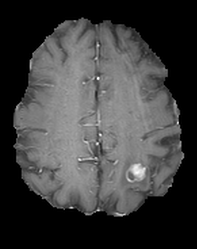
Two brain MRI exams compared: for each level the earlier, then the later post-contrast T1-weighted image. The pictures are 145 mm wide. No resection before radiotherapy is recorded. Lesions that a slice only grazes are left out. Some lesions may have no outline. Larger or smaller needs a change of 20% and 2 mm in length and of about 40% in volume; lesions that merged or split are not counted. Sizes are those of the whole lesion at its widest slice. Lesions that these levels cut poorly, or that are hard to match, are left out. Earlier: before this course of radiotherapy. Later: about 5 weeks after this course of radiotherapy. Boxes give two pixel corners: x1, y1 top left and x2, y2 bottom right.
Level 1, earlier: lesion in the left parietal lobe, 18 mm, box x1=126 y1=164 x2=146 y2=183.
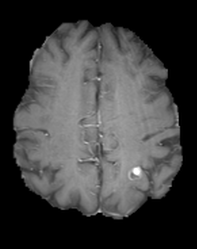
Level 1, later: the lesion in the left parietal lobe is smaller: 13 mm, previously 18 mm, box x1=128 y1=166 x2=143 y2=180.
- Outlined metastases on the whole exam: one earlier, one now.
- Their volume is 1.0 mL, previously 2.2 mL.
- Among the lesions described: one smaller.